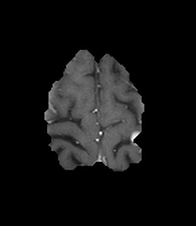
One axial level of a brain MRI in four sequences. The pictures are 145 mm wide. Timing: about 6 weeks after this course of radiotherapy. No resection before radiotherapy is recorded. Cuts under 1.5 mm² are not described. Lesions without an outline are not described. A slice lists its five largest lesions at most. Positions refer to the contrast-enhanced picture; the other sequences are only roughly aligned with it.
T1-weighted post-gadolinium image.
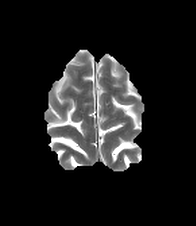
T2-weighted image.
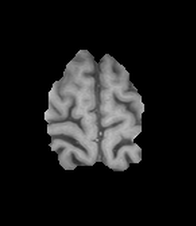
Unenhanced T1-weighted image.
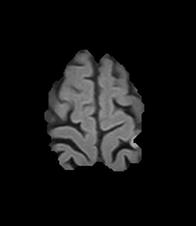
FLAIR image.
{"lesion 1": "metastasis in the left frontoparietal region, 12 × 7 mm, no edema outlined"}